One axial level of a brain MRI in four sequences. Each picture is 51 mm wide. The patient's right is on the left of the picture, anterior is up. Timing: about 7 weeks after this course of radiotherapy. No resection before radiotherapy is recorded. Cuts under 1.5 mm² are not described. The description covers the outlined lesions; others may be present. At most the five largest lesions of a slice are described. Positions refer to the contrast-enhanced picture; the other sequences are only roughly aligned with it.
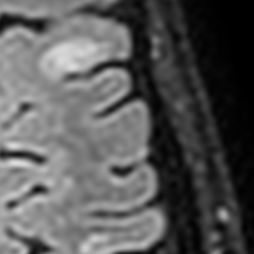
FLAIR image.
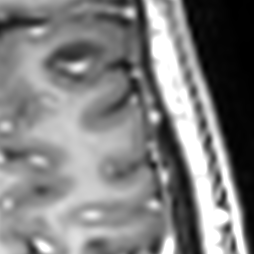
Post-contrast T1-weighted image.
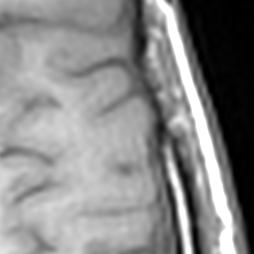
Pre-contrast T1-weighted image.
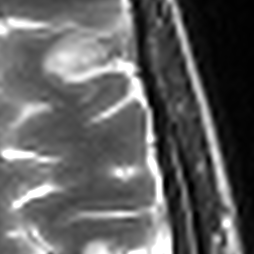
T2-weighted image.
- An enhancing metastasis in the left frontal lobe measures 6 × 3 mm. Surrounding edema measures 14 × 8 mm on this slice.